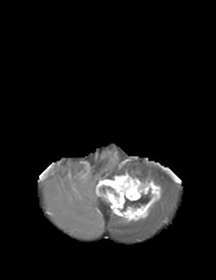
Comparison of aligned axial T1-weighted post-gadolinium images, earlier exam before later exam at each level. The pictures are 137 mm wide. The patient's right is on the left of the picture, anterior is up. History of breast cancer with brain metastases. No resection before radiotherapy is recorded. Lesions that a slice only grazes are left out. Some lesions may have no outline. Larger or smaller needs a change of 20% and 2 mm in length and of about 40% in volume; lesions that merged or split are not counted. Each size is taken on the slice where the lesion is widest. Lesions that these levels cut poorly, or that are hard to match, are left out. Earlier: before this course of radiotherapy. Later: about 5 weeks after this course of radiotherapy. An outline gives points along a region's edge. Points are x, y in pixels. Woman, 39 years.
Level 1, earlier: lesion in the left cerebellar hemisphere, 42 mm, outline (127, 172) (159, 183) (163, 193) (145, 221) (122, 223) (107, 202) (96, 195) (96, 185) (103, 178).
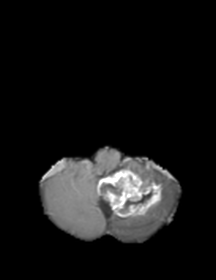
Level 1, later: the lesion in the left cerebellar hemisphere has a volume of 20 mL, previously 22 mL, outline (126, 169) (142, 177) (144, 181) (142, 192) (153, 182) (160, 183) (163, 187) (162, 201) (145, 216) (120, 218) (113, 213) (110, 204) (98, 194) (96, 187) (100, 179).
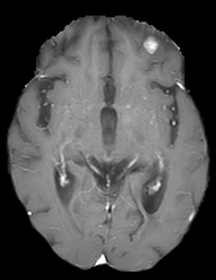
Level 2, earlier: lesion in the left frontal lobe, 13 mm, outline (147, 36) (155, 38) (159, 44) (153, 54) (148, 53) (143, 47) (143, 42).
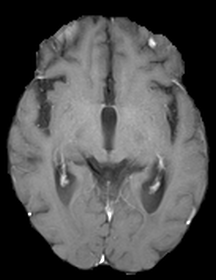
Level 2, later: the lesion in the left frontal lobe has shrunk from 13 to 7 mm (volume 0.86 to 0.21 mL), outline (150, 38) (153, 38) (156, 42) (156, 47) (154, 49) (148, 45) (148, 40).
Outlined metastases on the whole exam: two earlier, three now. Their volume is 21 mL, previously 23 mL. Among the lesions described: one smaller.